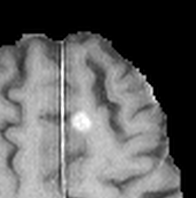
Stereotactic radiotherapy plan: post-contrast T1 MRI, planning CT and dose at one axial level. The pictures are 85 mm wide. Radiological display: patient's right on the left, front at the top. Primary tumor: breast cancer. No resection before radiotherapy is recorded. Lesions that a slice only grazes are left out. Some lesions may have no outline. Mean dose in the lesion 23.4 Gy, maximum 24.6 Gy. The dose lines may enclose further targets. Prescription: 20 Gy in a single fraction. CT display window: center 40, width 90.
There is an enhancing nodule in the left frontal lobe, measuring 11 × 9 mm.
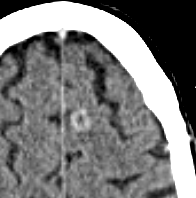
Planning CT at the same level.
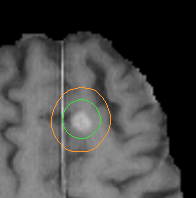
MRI with isodose lines: the green line is the prescription dose and the orange line half of it.
On this slice all or nearly all of the lesion lies inside the prescription line. The prescription dose covers 93% of the lesion's volume. The half-dose line encloses 28 × 25 mm on this slice.